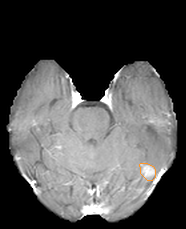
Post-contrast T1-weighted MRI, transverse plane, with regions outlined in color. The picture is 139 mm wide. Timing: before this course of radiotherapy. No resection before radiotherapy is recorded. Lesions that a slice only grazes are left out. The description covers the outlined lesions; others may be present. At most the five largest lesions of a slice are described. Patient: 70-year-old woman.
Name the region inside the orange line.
There is a metastasis near the tentorium on the left, measuring 15 × 10 mm.